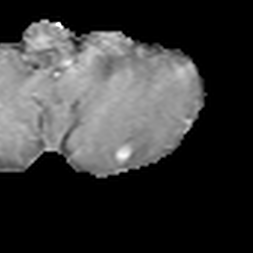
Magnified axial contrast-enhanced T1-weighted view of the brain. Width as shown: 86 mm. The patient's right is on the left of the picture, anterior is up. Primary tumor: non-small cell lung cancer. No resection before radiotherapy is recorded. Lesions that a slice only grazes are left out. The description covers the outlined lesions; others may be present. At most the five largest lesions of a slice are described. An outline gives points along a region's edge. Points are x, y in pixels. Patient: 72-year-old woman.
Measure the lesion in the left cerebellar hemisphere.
About 8 × 6 mm.
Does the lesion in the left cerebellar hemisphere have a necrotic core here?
No necrotic core is outlined in it.
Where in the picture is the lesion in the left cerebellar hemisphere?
Outline 126,143 131,144 134,153 130,160 117,163 116,151.